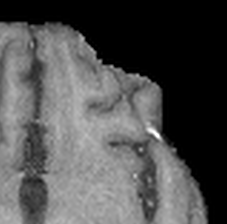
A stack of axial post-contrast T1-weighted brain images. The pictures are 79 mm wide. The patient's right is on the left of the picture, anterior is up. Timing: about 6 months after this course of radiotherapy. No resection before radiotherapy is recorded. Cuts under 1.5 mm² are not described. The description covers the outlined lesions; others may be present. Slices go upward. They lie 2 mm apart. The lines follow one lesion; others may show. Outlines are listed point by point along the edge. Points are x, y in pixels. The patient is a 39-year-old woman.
Slice 1: the lesion has no outline here.
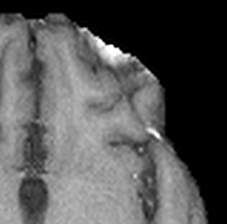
Slice 2: 7 × 4 mm, outline 105,50 112,52 117,57 118,63 106,62 100,56 101,52.
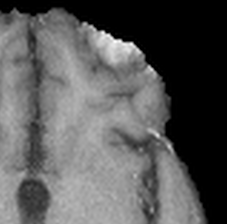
Slice 3: 8 × 4 mm, outline 106,45 113,45 119,57 120,62 116,67 109,65 105,58.
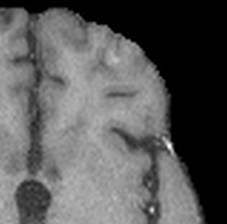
Slice 4: 5 × 5 mm, faint, outline 111,50 116,51 119,57 119,62 115,65 109,65 106,62 108,52.
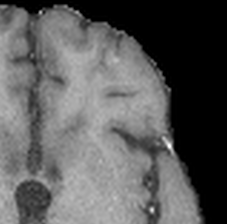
Slice 5: 5 × 4 mm, faint, outline 109,51 113,51 118,58 118,63 115,65 109,65 105,61.
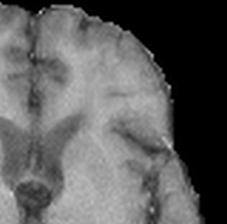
Slice 6: 5 × 5 mm, faint, outline 107,52 116,52 117,64 109,65 105,61.
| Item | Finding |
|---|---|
| Lesion | metastatic lesion at the surface of the left frontal lobe |
| Size | 8 × 4 mm axial, 9 mm high, 0.18 mL |